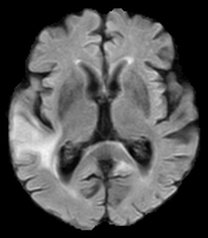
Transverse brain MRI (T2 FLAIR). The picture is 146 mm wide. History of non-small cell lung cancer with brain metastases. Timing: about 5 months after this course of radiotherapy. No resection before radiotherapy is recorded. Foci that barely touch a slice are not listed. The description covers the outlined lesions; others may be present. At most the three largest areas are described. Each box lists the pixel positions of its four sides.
Findings: Edema of 32 × 25 mm surrounds a 25 × 19 mm lesion in the right temporal lobe. Extent of the bright signal: box left=30, top=132, right=62, bottom=176.
Impression: Perilesional edema or treatment change.